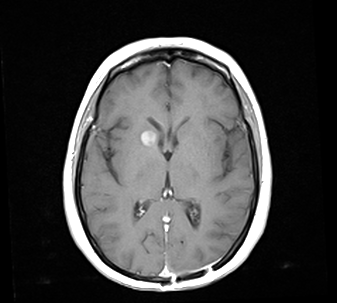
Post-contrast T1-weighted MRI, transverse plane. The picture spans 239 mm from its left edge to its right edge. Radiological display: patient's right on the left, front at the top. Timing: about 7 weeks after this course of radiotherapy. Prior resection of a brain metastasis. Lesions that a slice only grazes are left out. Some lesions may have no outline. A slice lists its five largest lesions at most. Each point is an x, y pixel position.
- In the right cerebral hemisphere there is a metastatic lesion, 13 × 12 mm. Location in the picture: (148, 138).